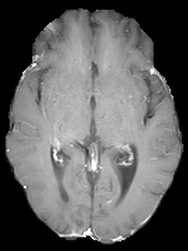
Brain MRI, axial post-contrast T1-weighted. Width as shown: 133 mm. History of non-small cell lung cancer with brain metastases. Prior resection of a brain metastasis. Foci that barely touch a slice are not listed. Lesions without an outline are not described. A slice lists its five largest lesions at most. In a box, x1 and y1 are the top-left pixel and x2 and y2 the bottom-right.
- Outlined tissue at the site of surgery in the right occipital lobe measures 19 × 13 mm. Its center does not enhance. In the picture: box x1=66 y1=209 x2=88 y2=235.